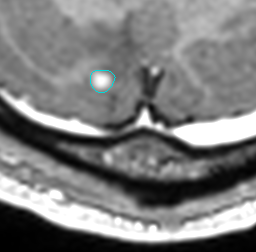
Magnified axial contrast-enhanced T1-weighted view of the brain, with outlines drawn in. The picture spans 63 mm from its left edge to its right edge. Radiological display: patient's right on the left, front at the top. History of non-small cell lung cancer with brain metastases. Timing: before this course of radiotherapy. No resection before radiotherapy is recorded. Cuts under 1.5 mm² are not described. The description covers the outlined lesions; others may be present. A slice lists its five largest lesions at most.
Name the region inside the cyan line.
An enhancing metastasis in the right cerebellar hemisphere measures 6 × 6 mm.